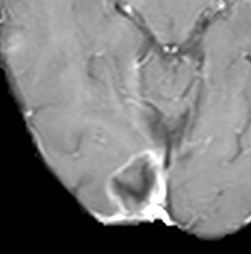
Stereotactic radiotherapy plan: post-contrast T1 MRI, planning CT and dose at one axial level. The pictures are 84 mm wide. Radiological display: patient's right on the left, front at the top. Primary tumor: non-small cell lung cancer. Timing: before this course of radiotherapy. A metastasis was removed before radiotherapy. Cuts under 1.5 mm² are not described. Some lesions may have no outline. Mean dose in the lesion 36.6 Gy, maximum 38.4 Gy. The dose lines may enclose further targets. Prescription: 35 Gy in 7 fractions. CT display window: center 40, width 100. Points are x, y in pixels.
Enhancing tissue at the site of surgery, 26 × 18 mm, lies in the right occipital lobe. Its center does not enhance. Position: (132, 188).
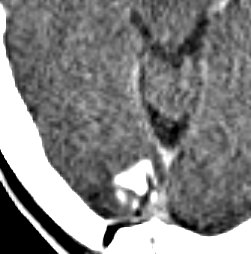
Planning CT at the same level.
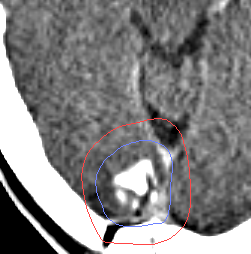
CT with isodose lines: the blue line is the prescription dose and the red line half of it.
{"prescription line": "encloses all or nearly all of the lesion on this slice", "covered by the prescription dose": "94% of the volume", "half-dose region": "46 × 40 mm"}